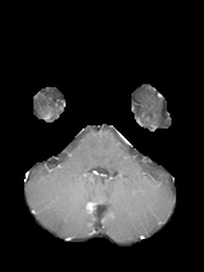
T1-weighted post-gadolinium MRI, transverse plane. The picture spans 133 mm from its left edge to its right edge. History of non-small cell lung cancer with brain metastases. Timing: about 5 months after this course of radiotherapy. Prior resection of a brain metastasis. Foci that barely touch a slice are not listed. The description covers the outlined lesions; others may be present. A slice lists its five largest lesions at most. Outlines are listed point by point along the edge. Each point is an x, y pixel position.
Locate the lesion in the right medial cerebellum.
Outline 87,202 96,202 96,210 91,215 85,211 85,205.
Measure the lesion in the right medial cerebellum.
About 10 × 8 mm.
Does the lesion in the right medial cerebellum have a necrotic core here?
No necrotic core is outlined in it.